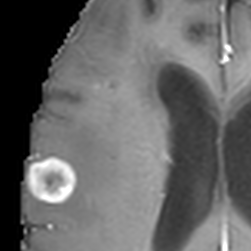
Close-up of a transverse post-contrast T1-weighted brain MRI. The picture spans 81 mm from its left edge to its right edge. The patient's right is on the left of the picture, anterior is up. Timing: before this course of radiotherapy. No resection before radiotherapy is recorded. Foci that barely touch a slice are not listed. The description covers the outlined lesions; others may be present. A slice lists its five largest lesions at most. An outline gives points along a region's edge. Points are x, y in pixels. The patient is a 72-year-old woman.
An enhancing metastasis in the right frontoparietal region measures 18 × 16 mm. It has a non-enhancing center. Position: outline (45, 156) (58, 156) (76, 170) (76, 193) (66, 204) (35, 200) (24, 190) (24, 169).